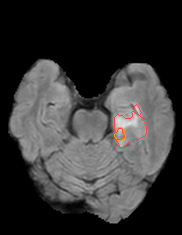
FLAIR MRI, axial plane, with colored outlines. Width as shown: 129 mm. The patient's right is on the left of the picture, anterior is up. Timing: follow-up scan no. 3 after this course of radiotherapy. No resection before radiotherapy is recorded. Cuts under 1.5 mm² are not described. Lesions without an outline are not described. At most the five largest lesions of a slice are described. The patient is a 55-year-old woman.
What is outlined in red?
Edema, covering 3.4 cm² of this slice.
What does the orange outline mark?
A lesion in the left cerebral hemisphere measures 9 × 7 mm.